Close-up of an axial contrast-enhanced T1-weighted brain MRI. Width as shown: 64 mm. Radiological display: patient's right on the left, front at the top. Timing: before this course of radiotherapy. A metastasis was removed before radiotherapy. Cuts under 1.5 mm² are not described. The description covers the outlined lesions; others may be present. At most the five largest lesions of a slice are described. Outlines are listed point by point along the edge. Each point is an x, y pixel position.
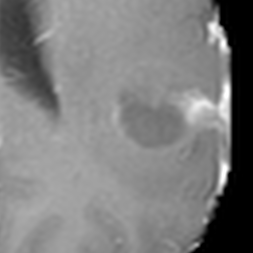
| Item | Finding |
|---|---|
| Lesion 1 | outlined tissue at the site of surgery in the left cerebral hemisphere, 26 × 26 mm, non-enhancing center; outline (153, 56) (187, 74) (216, 106) (192, 146) (168, 157) (132, 151) (112, 119) (122, 77) |